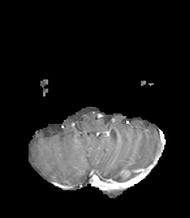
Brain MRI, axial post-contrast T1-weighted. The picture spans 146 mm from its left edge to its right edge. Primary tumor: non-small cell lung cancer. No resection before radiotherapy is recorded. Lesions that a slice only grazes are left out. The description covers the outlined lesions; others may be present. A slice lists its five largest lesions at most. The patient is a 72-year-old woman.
There is an enhancing metastasis in the left cerebellar hemisphere, measuring 8 × 6 mm.